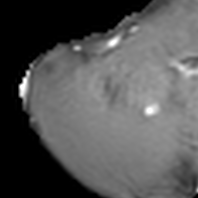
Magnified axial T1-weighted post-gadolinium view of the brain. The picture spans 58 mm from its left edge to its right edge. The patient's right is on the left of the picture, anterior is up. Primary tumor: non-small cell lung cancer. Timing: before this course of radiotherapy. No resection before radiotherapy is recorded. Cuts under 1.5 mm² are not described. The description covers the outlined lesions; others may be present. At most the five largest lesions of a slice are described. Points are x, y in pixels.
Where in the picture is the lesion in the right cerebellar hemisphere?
(149, 106).
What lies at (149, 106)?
In the right cerebellar hemisphere there is an enhancing nodule, 6 × 6 mm.
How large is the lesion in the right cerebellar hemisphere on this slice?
About 6 × 6 mm.